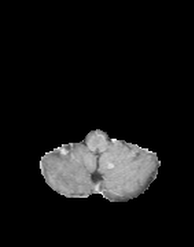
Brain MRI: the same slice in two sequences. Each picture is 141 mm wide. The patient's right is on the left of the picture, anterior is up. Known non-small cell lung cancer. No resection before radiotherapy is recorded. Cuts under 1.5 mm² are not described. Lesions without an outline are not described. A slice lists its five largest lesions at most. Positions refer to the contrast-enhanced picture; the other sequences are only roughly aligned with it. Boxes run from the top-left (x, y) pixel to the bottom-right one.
T1-weighted post-gadolinium image.
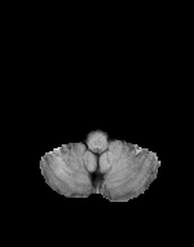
T2 FLAIR image.
- A faint lesion, 5 × 4 mm, lies in the left medial cerebellum. No surrounding edema is seen on this slice. Position: box (108, 163) to (114, 169).